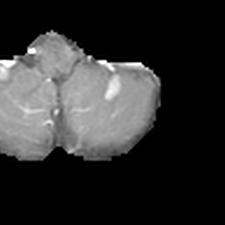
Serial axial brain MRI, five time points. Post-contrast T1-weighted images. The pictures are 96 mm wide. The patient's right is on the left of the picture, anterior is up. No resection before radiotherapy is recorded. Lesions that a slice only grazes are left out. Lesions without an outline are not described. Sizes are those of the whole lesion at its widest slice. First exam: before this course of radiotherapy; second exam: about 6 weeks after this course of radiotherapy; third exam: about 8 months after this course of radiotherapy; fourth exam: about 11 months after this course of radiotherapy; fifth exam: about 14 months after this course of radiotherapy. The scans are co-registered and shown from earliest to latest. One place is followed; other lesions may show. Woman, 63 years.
First exam: 12 × 7 mm, 0.55 mL.
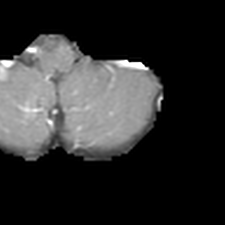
Second exam: 6 × 5 mm, 0.14 mL, faint.
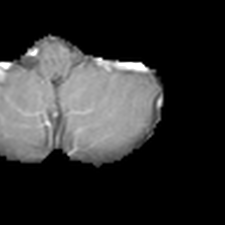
Third exam: no lesion outlined at this place.
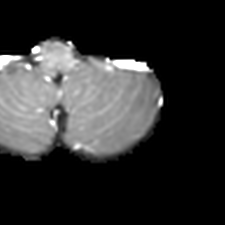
Fourth exam: no lesion outlined at this place.
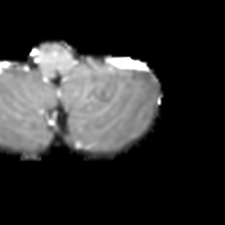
Fifth exam: no lesion outlined at this place.
Findings: The images follow a lesion in the left cerebellar hemisphere. On the second exam, it decreased from 12 to 6 mm. On the third exam, it has no outline now; it measured 6 mm. On the fourth exam, it still has no outline. On the fifth exam, it still has no outline.
Impression: Lesion in the left cerebellar hemisphere: no longer outlined.